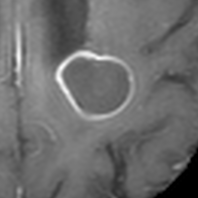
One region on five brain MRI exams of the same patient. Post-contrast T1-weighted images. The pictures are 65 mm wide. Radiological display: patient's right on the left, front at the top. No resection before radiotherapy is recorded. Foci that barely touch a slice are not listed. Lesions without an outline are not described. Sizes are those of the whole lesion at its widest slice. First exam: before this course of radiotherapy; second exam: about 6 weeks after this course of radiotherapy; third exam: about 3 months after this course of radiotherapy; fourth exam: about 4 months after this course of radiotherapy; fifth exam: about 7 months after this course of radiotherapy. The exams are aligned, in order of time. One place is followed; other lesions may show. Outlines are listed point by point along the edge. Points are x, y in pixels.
First exam: 28 × 23 mm, 8.6 mL, outline 78,49 120,56 133,69 137,95 117,118 83,122 65,102 52,76.
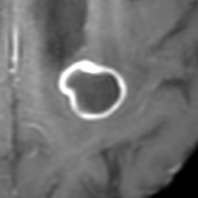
Second exam: 24 × 21 mm, 6.2 mL, outline 79,59 98,59 128,83 123,105 103,122 75,117 56,90 61,71.
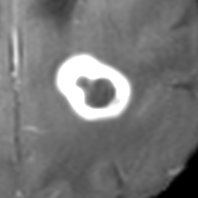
Third exam: 28 × 23 mm, 8.7 mL, outline 75,49 96,53 133,81 134,101 123,118 83,125 53,93 53,72.
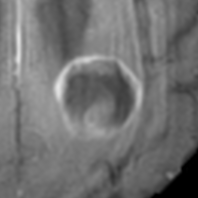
Fourth exam: 37 × 25 mm, 18 mL, faint, outline 97,53 120,57 141,75 145,98 136,126 107,142 86,142 66,129 53,88 62,67.
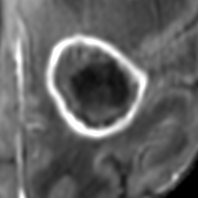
Fifth exam: 37 × 32 mm, 17 mL, outline 71,34 94,34 150,73 143,110 110,141 74,136 43,87 53,44.
A metastasis in the left frontoparietal region is followed. On the second exam, it measures 24 mm, previously 28 mm (volume 8.6 to 6.2 mL). On the third exam, it measures 28 mm against 24 mm before (volume 6.2 to 8.7 mL). On the fourth exam, it increased from 28 to 37 mm. On the fifth exam, it measures 37 mm, previously 37 mm (volume 18 to 17 mL).